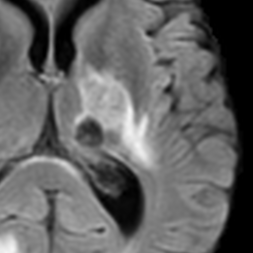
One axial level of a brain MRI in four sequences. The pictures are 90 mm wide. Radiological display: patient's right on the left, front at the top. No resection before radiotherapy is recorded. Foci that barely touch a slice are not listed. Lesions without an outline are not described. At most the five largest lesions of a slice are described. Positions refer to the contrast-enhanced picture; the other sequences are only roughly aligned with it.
FLAIR image.
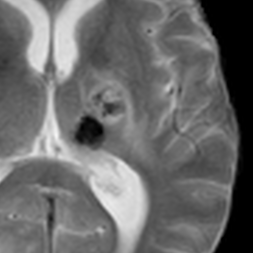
T2-weighted image.
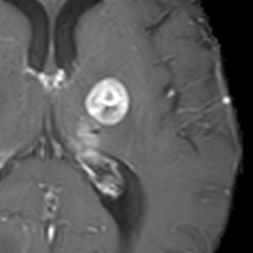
Contrast-enhanced T1-weighted image.
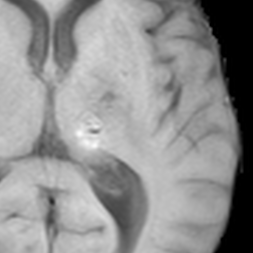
Unenhanced T1-weighted image.
Findings: In the left deep gray matter there is an enhancing lesion, 19 × 18 mm. A small part of it does not enhance. T2/FLAIR-bright signal of 23 × 17 mm, in keeping with edema, is outlined beside it.
Impression: Enhancing metastasis in the left deep gray matter.